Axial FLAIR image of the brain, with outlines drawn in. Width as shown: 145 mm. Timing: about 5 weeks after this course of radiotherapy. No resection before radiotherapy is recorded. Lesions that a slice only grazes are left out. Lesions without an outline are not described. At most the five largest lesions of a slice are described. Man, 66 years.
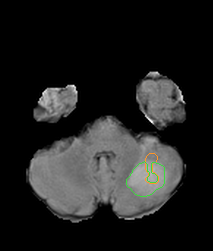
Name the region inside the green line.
FLAIR-bright signal (edema or treatment change), covering 3.7 cm² of this slice.
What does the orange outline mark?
There is a metastasis in the left cerebellar hemisphere, measuring 20 × 12 mm.